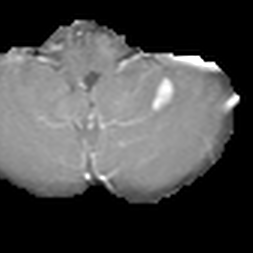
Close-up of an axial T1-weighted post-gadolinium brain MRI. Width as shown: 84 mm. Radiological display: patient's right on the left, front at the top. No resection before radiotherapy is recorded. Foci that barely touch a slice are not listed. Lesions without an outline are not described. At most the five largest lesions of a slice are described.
- A metastatic lesion, 12 × 7 mm, lies in the left cerebellar hemisphere.